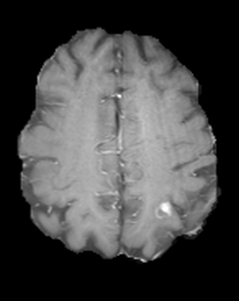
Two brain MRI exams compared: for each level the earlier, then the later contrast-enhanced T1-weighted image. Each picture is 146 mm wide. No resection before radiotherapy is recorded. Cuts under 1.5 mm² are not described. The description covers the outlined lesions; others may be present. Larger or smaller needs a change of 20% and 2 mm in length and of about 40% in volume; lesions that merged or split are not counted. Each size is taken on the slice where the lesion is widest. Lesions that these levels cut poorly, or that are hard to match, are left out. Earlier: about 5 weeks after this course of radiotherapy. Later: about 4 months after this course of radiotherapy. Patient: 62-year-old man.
Level 1, earlier: lesion in the left parietal lobe, 13 mm.
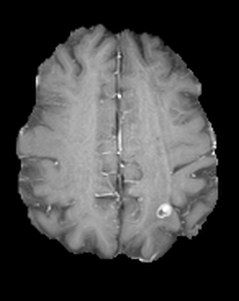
Level 1, later: the lesion in the left parietal lobe measures 12 mm, previously 13 mm (volume 1.0 to 0.54 mL).
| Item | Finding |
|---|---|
| Outlined metastases | 1 earlier, 1 later |
| Their volume | 1.0 to 0.54 mL |